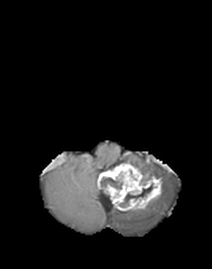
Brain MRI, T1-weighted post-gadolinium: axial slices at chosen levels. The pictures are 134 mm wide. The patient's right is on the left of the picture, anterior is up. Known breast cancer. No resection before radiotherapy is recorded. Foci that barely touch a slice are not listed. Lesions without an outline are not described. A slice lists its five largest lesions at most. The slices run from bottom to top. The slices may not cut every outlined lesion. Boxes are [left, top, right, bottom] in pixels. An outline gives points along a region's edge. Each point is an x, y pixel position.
Slice 1: Enhancing metastasis in the left cerebellar hemisphere, 43 × 31 mm, (122, 183).
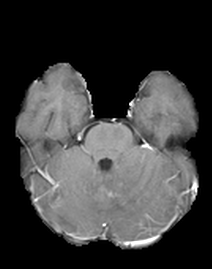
Slice 2: Lesion in the left cerebellar hemisphere, 9 × 4 mm, (111, 194); faint lesion in the left medial cerebellum, 4 mm, (120, 184).
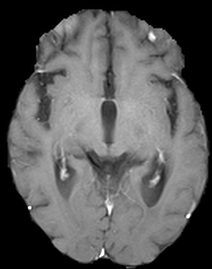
Slice 3: Metastasis at the surface of the left frontal lobe, 7 × 5 mm, (151, 36).
Findings: Number of metastases: three; total tumor volume 21 mL. The largest by volume, 43 × 31 mm, is in the left cerebellar hemisphere. One lies above the tentorium and two below it.
Impression: Multiple brain metastases.